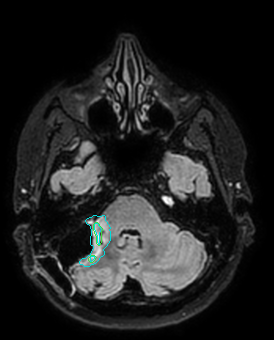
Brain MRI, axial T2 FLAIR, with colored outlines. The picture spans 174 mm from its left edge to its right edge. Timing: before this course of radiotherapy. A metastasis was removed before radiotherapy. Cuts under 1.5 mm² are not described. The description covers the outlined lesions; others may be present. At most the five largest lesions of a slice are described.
Green: tumor; cyan: FLAIR-bright signal (edema or treatment change).
There is outlined tumor tissue over the right cerebellar hemisphere, measuring 25 mm from end to end in two parts. Surrounding edema measures 34 × 19 mm on this slice.